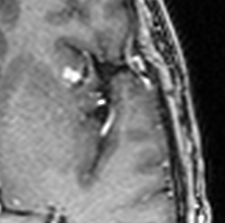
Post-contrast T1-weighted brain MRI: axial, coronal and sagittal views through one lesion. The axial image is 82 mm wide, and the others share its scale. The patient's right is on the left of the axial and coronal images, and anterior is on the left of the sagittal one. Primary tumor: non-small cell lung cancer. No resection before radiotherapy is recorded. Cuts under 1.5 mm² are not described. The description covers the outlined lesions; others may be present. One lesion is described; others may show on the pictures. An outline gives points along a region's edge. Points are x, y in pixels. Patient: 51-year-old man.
Axial: 10 × 8 mm, outline 65,68 73,68 87,74 86,84 77,90 66,87 62,83 62,72.
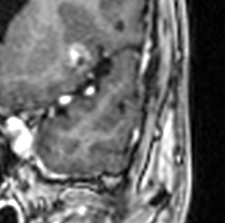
Coronal: 11 × 10 mm, outline 74,43 80,43 91,51 91,55 87,58 91,61 91,66 81,73 70,67 63,58 68,47.
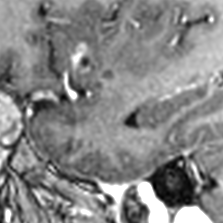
Sagittal: 11 × 8 mm, outline 80,43 87,44 91,66 89,73 75,71 70,63 70,56 76,51 76,47.
Findings: There is a metastasis in the left subinsular region. Overall size: 10 × 8 mm axially, 11 mm craniocaudally; volume 0.40 mL. About 13% of the lesion is necrotic.